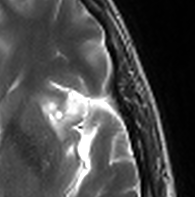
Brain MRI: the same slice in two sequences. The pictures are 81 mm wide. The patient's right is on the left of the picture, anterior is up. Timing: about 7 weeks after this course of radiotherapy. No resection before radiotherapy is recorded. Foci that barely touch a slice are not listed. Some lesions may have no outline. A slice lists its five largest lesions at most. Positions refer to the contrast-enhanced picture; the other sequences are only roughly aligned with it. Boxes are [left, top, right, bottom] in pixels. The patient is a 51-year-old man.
T2-weighted image.
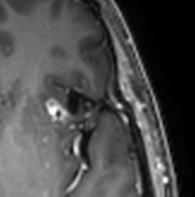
Contrast-enhanced T1-weighted image.
{"lesion 1": "enhancing metastasis in the left subinsular region, 12 × 7 mm, edema 24 × 19 mm; box [45, 98, 69, 122]"}